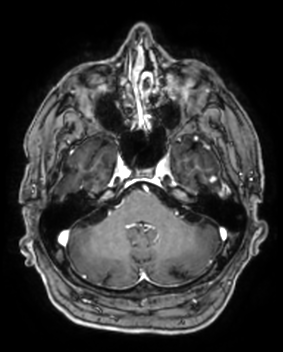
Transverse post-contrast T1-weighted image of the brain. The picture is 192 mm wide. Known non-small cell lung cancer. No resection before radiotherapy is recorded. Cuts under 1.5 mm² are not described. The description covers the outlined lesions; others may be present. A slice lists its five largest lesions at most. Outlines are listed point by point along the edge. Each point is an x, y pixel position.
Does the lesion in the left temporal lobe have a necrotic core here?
No necrotic core is outlined in it.
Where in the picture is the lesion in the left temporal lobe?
Outline (212, 175) (216, 175) (219, 179) (213, 184) (209, 184) (207, 180).
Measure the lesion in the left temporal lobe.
About 8 × 6 mm.